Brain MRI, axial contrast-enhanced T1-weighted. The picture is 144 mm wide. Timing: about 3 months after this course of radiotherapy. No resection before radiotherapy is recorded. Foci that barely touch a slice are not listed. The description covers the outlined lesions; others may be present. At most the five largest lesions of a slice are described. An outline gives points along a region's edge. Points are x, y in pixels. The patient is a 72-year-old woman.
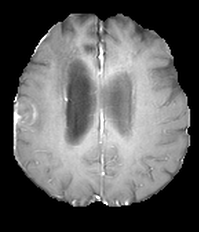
There is a faint lesion in the right frontoparietal region, measuring 19 × 16 mm. In the picture: outline 24,99 32,101 37,106 39,114 34,124 21,123 16,114 18,103.